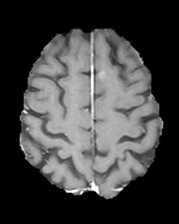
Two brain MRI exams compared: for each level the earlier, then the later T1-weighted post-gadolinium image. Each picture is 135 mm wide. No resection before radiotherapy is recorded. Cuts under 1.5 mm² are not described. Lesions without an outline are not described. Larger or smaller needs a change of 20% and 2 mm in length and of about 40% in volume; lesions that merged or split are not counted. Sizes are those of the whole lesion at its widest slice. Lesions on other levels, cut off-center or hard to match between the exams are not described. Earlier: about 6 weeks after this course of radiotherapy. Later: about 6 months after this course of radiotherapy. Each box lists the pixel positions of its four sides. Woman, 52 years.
Level 1, earlier: lesion in the left frontal lobe, 9 mm, faint.
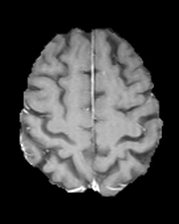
Level 1, later: the lesion in the left frontal lobe measures 7 mm against 9 mm before (volume 0.28 to 0.12 mL).
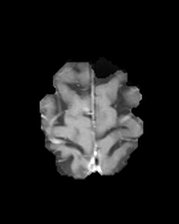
Level 2, earlier: lesion in the paramedian frontal region, 6 mm, faint, box left=83, top=105, right=90, bottom=112.
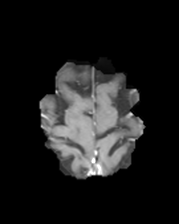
Level 2, later: the lesion in the paramedian frontal region is not outlined any more (6 mm before).
- Outlined metastases on the whole exam: two earlier, one now.
- Their volume is 0.12 mL, previously 0.42 mL.
- Among the lesions described: one no longer outlined.